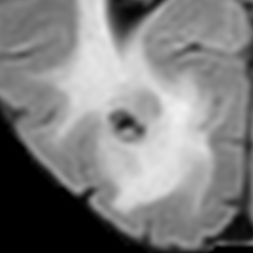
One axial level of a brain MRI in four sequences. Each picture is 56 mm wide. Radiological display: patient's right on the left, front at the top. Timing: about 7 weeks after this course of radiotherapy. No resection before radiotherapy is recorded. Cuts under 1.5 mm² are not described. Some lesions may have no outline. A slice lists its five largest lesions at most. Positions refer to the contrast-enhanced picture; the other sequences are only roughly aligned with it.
FLAIR image.
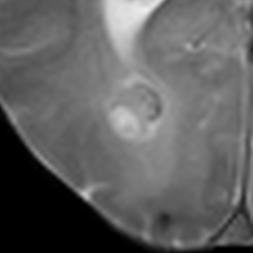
T2-weighted image.
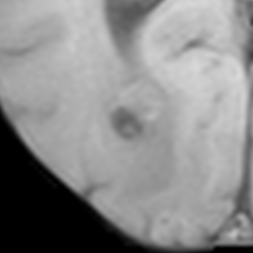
Unenhanced T1-weighted image.
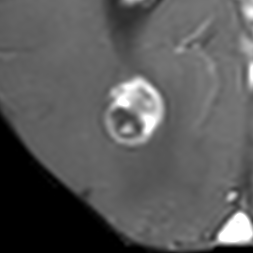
Post-contrast T1-weighted image.
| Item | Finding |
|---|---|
| Lesion 1 | enhancing lesion in the right parieto-occipital region, 17 × 14 mm, edema 30 × 19 mm |